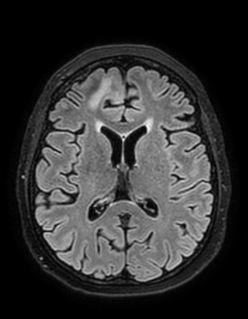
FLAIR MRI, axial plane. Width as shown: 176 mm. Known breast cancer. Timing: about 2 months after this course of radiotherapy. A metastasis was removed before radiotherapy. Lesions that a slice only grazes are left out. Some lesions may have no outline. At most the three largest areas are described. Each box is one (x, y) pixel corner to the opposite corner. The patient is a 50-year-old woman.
- Edema of 28 × 12 mm is seen at this level, with no outlined lesion in it. Extent of the bright signal: box (86, 77) to (113, 111).